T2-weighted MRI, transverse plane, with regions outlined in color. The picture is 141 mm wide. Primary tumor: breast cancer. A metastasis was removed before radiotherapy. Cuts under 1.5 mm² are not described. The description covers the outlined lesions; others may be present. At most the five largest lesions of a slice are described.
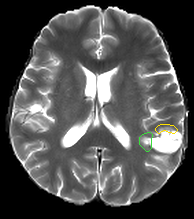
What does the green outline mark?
T2-bright signal (edema or treatment change), covering 0.9 cm² of this slice.
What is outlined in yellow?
There is outlined tumor tissue in the left parietal lobe, measuring 15 × 6 mm.